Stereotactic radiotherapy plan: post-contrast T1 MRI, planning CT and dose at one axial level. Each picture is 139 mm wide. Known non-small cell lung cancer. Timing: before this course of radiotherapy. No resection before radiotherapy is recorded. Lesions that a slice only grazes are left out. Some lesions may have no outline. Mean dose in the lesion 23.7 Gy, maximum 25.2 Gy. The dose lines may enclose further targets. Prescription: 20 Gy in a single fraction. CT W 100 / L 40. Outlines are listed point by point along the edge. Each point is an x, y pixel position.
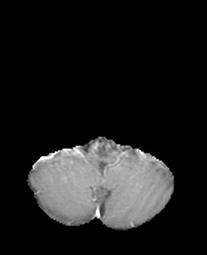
There is a lesion in the right cerebellar hemisphere, measuring 8 × 7 mm. It barely stands out from the surrounding brain here. Position: outline 61,173 71,179 67,185 57,180.
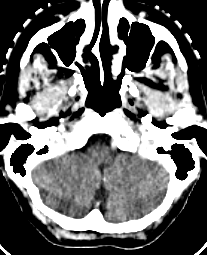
Planning CT at the same level.
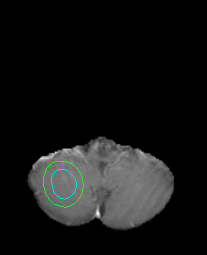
MRI with isodose lines: the cyan line is the prescription dose and the green line half of it.
On this slice all or nearly all of the lesion lies inside the prescription line. The prescription dose covers 97% of the lesion's volume.